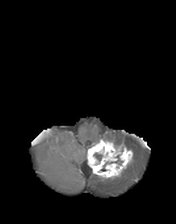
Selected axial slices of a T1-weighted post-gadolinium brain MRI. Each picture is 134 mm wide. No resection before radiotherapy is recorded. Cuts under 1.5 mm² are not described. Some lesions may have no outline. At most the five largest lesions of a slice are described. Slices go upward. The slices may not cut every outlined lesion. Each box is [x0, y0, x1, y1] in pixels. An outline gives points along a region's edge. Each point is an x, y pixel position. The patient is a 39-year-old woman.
Slice 1: Metastasis in the left cerebellar hemisphere, 38 × 32 mm, box [88, 139, 135, 180].
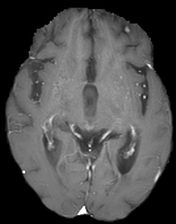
Slice 2: Poorly enhancing lesion at the surface of the left frontal lobe, 7 × 4 mm, box [124, 25, 131, 33].
Number of metastases: two; total tumor volume 18 mL. The largest by volume lies in the left cerebellar hemisphere and measures 38 × 32 mm. Supratentorial: one; infratentorial: one.